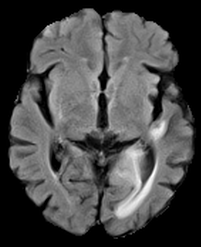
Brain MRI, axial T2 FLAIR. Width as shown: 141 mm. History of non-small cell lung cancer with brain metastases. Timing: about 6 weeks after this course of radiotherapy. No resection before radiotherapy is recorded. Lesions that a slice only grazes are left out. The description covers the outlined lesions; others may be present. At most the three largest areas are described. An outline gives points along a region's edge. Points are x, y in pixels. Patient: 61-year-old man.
- An area of bright signal 48 × 23 mm across, edema or treatment change, touches no outlined lesion on this slice. Extent of the bright signal: outline 131,152 136,152 137,154 139,177 142,179 141,189 143,191 145,189 146,183 152,172 152,169 154,167 157,167 158,170 152,182 149,193 141,204 129,215 122,218 116,218 113,214 116,207 120,203 128,199 135,192 137,187 137,185 133,179 133,175 135,173 133,171 132,158 130,156.
- A lesion of 8 × 6 mm in the left temporo-insular region has surrounding bright signal, in keeping with edema, over 13 × 8 mm. Extent of the bright signal: outline 162,122 165,123 163,134 157,138 154,138 152,135 152,131 156,132 160,128 160,125.